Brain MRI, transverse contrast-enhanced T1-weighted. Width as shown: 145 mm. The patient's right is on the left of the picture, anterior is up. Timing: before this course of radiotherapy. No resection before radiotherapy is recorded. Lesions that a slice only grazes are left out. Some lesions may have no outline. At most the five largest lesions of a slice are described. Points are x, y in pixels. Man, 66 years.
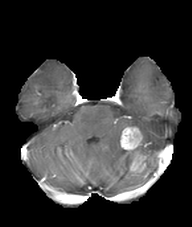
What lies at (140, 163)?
A metastatic lesion, 18 × 14 mm, lies in the left cerebellar hemisphere.